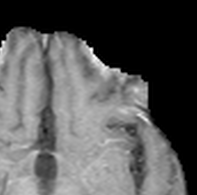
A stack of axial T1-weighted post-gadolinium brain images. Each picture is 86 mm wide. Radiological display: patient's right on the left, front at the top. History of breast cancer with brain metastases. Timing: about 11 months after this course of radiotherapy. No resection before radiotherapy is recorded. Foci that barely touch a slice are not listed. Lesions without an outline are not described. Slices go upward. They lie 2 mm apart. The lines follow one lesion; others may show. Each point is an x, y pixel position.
Slice 1: the lesion has no outline here.
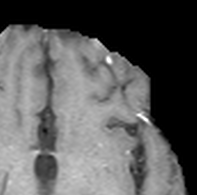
Slice 2: 5 mm, (109, 60).
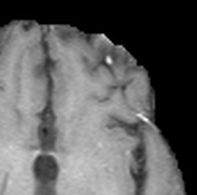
Slice 3: 5 × 4 mm, (108, 60).
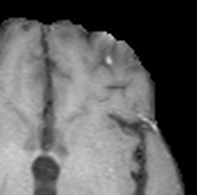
Slice 4: 5 × 4 mm, (109, 60).
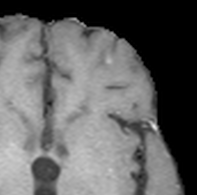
Slice 5: 4 mm, faint, (108, 59).
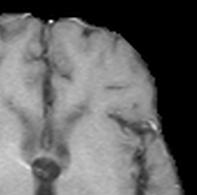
Slice 6: the lesion has no outline here.
- The images show an enhancing metastasis at the surface of the left frontal lobe.
- It measures 5 × 4 mm in the axial plane and 9 mm in total height, with a volume of 0.10 mL.